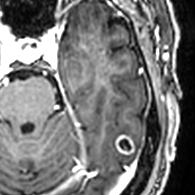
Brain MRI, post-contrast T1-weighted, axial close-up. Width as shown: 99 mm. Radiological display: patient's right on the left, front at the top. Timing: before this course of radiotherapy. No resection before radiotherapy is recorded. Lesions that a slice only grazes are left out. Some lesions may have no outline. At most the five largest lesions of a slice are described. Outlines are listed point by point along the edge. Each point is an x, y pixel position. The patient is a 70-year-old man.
A metastasis, 14 × 11 mm, lies in the left temporal lobe. It has a non-enhancing center. Location in the picture: outline 120,133 125,133 132,137 137,145 136,154 130,157 124,157 116,151 113,141.